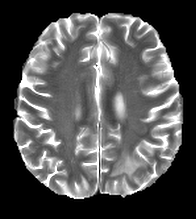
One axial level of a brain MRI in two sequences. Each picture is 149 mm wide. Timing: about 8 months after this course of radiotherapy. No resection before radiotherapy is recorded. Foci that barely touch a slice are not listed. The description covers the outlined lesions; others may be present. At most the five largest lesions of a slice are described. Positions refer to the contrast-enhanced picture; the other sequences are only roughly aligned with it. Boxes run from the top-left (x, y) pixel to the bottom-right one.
T2-weighted image.
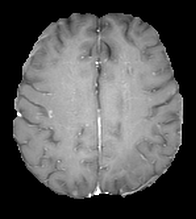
Post-contrast T1-weighted image.
- Two lesions are outlined on this slice.
- A lesion in the right frontoparietal region measures 7 × 5 mm. Its enhancement is faint at this level. Location in the picture: box (47, 109) to (54, 118).
- There is a lesion at the surface of the right parieto-occipital region, measuring 5 × 5 mm. It barely stands out from the surrounding brain here. Location in the picture: box (72, 190) to (78, 196).